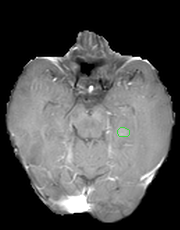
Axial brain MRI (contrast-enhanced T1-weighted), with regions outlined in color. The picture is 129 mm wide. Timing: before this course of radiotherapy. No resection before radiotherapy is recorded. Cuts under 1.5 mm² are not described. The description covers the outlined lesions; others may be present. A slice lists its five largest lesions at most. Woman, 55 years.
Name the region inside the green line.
In the left temporal lobe there is a poorly enhancing lesion, 8 × 7 mm.